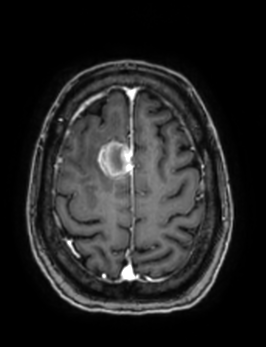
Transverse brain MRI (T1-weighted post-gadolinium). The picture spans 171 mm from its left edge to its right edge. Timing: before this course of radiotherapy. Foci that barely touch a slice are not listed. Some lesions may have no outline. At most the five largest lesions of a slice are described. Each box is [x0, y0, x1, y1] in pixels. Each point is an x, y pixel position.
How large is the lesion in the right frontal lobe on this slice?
About 27 × 23 mm.
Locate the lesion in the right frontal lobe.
Box [96, 139, 132, 180].